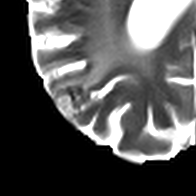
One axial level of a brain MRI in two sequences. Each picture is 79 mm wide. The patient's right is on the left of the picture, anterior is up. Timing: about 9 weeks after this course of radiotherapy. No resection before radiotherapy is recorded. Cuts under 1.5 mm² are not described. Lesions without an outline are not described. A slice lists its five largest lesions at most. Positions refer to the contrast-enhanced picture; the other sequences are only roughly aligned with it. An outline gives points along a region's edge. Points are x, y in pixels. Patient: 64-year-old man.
T2-weighted image.
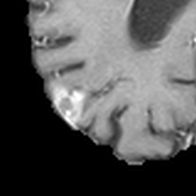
Contrast-enhanced T1-weighted image.
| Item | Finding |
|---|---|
| Lesion 1 | enhancing lesion in the right parieto-occipital region, 19 × 14 mm, necrotic center, edema 28 × 16 mm; outline (54, 86) (63, 86) (69, 91) (81, 91) (83, 93) (83, 103) (79, 107) (81, 114) (76, 120) (75, 128) (68, 127) (54, 113) |